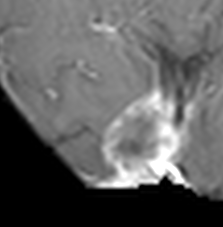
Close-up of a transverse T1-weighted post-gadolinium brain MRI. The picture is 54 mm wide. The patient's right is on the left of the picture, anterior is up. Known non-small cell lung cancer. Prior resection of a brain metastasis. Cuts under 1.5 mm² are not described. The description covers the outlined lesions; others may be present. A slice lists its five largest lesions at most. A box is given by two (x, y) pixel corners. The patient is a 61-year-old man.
Findings: There is enhancing tissue at the operated site near the tentorium on the right, measuring 23 × 20 mm. Its center does not enhance. Location in the picture: box (97, 89)-(180, 180).
Impression: Enhancing tissue at the site of surgery near the tentorium on the right.